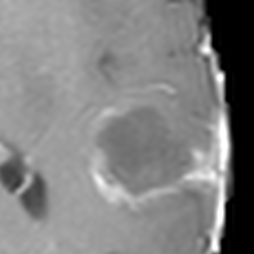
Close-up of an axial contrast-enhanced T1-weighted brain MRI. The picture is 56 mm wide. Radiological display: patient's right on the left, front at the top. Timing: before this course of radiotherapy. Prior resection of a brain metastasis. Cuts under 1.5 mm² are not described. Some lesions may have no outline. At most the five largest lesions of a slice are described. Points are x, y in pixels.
{"lesion 1": "outlined tissue at the site of surgery in the left cerebral hemisphere, 31 × 29 mm, non-enhancing center; (137, 150)"}